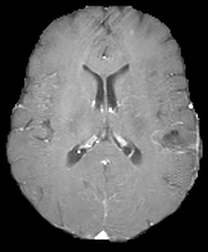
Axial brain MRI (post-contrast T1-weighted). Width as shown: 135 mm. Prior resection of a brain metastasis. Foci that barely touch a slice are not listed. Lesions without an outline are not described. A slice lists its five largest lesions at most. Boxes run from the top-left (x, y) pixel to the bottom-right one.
- Outlined tissue at the operated site, 21 × 19 mm, lies in the left parietal lobe. Its enhancement is faint at this level. Position: box (158, 129) to (190, 158).